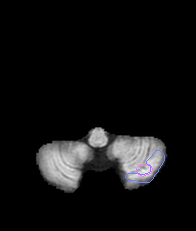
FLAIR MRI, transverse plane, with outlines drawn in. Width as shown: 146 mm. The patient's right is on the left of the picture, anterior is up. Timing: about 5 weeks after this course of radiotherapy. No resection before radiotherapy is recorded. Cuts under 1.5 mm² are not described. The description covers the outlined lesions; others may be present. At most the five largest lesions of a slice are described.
Magenta: tumor; blue: edema.
Findings: In the left cerebellar hemisphere there is a lesion, 11 × 8 mm. Surrounding edema measures 33 × 18 mm on this slice.